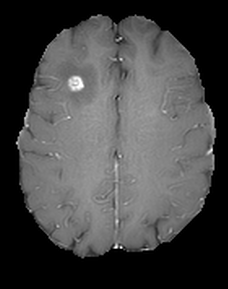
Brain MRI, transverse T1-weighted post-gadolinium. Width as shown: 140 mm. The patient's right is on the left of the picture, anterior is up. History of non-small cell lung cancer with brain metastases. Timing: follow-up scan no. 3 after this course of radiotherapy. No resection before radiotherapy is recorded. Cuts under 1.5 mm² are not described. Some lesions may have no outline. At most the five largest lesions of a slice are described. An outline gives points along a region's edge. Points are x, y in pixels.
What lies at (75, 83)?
In the right frontal lobe there is an enhancing lesion, 13 × 12 mm.
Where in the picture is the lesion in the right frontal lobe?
Outline 74,74 80,75 86,86 78,93 71,92 66,85 66,80.
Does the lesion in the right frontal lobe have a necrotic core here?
No necrotic core is outlined in it.